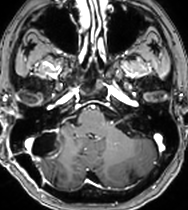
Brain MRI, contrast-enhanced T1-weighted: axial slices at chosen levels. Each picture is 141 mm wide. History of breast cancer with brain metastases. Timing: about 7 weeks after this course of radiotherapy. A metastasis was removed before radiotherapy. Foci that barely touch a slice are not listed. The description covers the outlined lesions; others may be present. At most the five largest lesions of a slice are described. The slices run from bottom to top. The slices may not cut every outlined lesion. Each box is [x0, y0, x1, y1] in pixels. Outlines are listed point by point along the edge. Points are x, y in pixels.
Slice 1: Enhancing tissue at the operated site over the right cerebellar hemisphere, 22 mm from end to end in two parts.
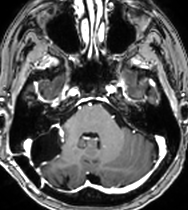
Slice 2: Enhancing tissue at the site of surgery over the right cerebellar hemisphere, 5 × 4 mm; enhancing tissue at the operated site in the right cerebellar hemisphere, 4 mm; enhancing tissue at the operated site over the right cerebellar hemisphere, 14 mm long and up to 4 mm thick.
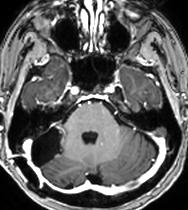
Slice 3: Enhancing tissue at the site of surgery at the surface of the right cerebellar hemisphere, 3 mm; outlined tissue at the site of surgery over the right cerebellar hemisphere, 14 mm from end to end in two parts, parts at (59, 127) and (62, 140).
Outlined tissue at the operated site over the right cerebellar hemisphere measures 22 × 7 mm.